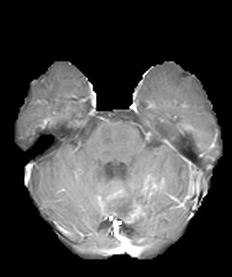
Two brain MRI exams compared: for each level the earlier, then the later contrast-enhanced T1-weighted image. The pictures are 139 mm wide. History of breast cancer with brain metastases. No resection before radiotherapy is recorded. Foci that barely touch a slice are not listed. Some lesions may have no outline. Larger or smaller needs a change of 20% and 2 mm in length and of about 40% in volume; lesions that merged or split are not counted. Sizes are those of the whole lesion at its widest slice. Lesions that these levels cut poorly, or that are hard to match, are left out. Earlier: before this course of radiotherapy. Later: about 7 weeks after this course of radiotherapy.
Level 1, earlier: lesion in the cerebellum on both sides of the midline, 46 mm, faint.
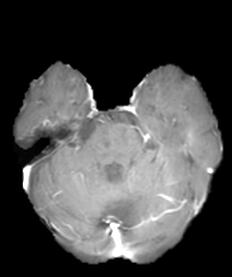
Level 1, later: the lesion in the cerebellum on both sides of the midline measures 42 mm against 46 mm before (volume 7.9 to 6.9 mL).
Findings: Outlined metastases on the whole exam: one earlier, one now. Their volume is 6.9 mL, previously 7.9 mL.